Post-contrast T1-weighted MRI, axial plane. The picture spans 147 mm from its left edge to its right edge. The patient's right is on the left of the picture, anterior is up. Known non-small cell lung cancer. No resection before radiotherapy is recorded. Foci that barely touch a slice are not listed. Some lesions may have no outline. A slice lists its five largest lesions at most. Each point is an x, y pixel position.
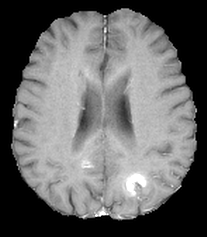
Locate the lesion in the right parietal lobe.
(85, 164).
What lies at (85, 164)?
In the right parietal lobe there is an enhancing nodule, 11 × 8 mm.